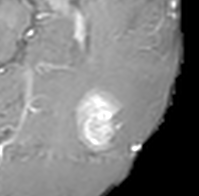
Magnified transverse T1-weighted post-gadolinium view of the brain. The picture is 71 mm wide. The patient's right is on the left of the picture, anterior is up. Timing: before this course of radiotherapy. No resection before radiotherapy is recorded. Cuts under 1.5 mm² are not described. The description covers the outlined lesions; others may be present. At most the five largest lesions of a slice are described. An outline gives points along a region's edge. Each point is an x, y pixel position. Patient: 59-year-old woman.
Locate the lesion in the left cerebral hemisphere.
Outline 89,87 105,88 123,103 117,118 126,123 108,151 89,151 73,130 76,99.
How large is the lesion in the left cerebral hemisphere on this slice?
About 23 × 19 mm.
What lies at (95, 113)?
An enhancing metastasis, 23 × 19 mm, lies in the left cerebral hemisphere.